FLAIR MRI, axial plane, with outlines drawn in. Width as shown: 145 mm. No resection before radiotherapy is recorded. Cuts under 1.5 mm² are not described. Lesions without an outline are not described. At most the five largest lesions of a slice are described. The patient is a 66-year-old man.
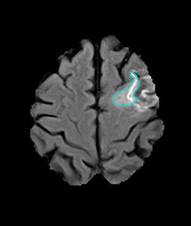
Cyan: FLAIR-bright signal (edema or treatment change).